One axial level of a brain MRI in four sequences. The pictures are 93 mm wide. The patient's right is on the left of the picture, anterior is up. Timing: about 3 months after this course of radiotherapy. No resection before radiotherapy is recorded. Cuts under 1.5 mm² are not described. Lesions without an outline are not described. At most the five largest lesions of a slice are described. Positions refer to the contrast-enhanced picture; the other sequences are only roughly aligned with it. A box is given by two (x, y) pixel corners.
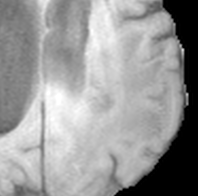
Unenhanced T1-weighted image.
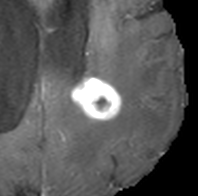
Contrast-enhanced T1-weighted image.
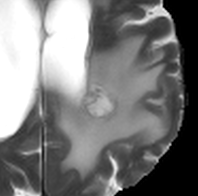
T2-weighted image.
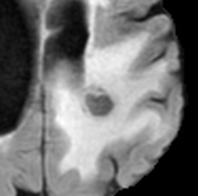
FLAIR image.
- An enhancing metastasis in the left frontoparietal region measures 28 × 23 mm. T2/FLAIR-bright signal around it, in keeping with edema, spans 77 × 60 mm. In the picture: box (67, 74)-(125, 123).